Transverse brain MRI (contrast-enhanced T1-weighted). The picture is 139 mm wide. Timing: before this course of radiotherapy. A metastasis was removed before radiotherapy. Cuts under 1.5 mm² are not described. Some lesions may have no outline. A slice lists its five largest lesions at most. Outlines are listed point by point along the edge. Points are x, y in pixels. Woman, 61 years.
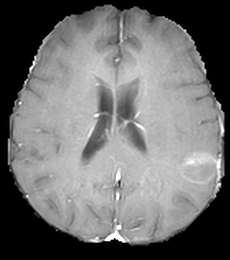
There is outlined tissue at the operated site in the left parietal lobe, measuring 19 × 10 mm. It barely stands out from the surrounding brain here. Position: outline 193,152 210,152 213,155 213,160 208,165 200,165 197,167 184,166 182,160.